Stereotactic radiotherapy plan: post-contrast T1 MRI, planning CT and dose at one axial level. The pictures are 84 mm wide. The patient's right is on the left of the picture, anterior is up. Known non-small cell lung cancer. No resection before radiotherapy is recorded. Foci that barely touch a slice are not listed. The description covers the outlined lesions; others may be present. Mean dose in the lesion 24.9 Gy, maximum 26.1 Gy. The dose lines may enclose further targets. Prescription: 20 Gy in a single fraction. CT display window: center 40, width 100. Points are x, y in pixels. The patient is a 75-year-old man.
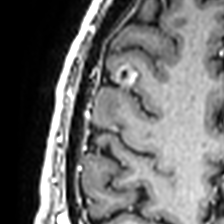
In the right frontal lobe there is an enhancing nodule, 10 × 10 mm. It is partly non-enhancing, probably from necrosis. Position: (126, 76).
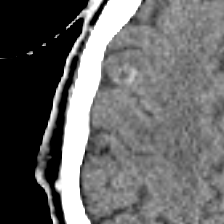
Planning CT at the same level.
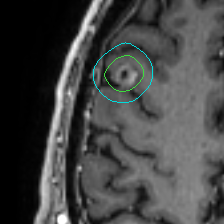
MRI with isodose lines: the green line is the prescription dose and the cyan line half of it.
Findings: On this slice all or nearly all of the lesion lies inside the prescription line. The prescription dose covers 100% of the lesion's volume. The half-dose line encloses 22 × 22 mm on this slice.